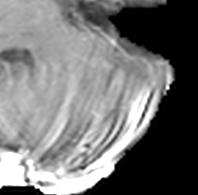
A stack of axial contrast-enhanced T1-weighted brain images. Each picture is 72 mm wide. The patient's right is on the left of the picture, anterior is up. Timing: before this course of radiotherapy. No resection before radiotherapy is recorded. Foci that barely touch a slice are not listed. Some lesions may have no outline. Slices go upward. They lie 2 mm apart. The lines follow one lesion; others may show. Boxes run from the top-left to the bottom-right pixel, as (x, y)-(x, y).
Slice 1: the lesion has no outline here.
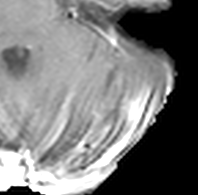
Slice 2: 8 × 6 mm, box (128, 101)-(142, 122).
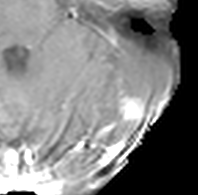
Slice 3: 11 × 10 mm, box (120, 95)-(145, 123).
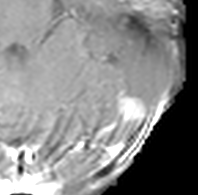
Slice 4: 13 × 10 mm, box (117, 92)-(145, 123).
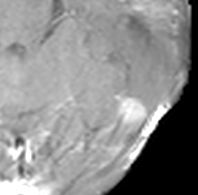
Slice 5: 15 × 11 mm, box (114, 95)-(145, 128).
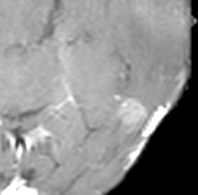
Slice 6: 15 × 12 mm, box (114, 95)-(148, 134).
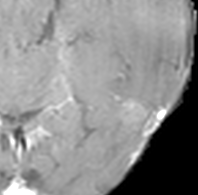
Slice 7: 14 × 10 mm in two parts, faint, parts at box (114, 95)-(120, 101) and box (117, 98)-(147, 126).
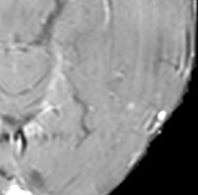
Slice 8: 5 mm, faint, box (125, 101)-(137, 113).
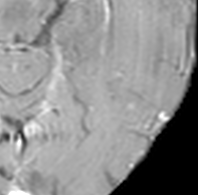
Slice 9: 3 mm, faint, box (129, 104)-(135, 111).
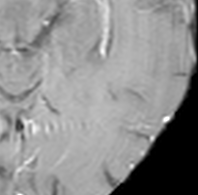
Slice 10: the lesion has no outline here.
There is an enhancing metastasis near the tentorium on the left. Overall size: 15 × 12 mm axially, 16 mm craniocaudally; volume 1.0 mL.